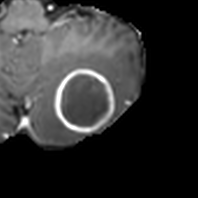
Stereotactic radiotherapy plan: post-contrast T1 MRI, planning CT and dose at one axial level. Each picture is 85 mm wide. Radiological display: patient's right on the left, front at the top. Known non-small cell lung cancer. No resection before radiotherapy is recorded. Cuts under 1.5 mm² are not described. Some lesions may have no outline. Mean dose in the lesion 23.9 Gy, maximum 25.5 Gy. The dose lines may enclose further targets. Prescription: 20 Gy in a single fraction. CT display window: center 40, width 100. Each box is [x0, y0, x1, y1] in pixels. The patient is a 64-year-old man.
There is a ring-enhancing lesion in the left cerebellar hemisphere, measuring 29 × 27 mm. It is ring-enhancing with central necrosis. Location in the picture: box [53, 69, 116, 134].
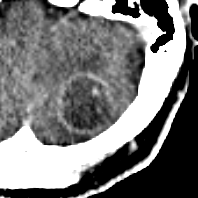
Planning CT at the same level.
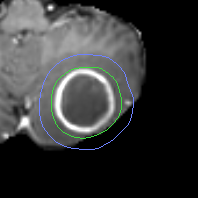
MRI with isodose lines: the green line is the prescription dose and the blue line half of it.
{"prescription line": "encloses all or nearly all of the lesion on this slice", "covered by the prescription dose": "95% of the volume", "half-dose region": "43 × 41 mm"}